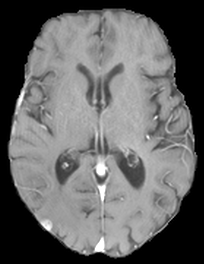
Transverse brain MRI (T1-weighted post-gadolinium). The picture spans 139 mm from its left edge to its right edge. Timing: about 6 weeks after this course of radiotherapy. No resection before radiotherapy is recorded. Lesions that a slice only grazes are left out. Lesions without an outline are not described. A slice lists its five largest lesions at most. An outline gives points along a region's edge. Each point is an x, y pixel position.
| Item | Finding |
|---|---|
| Lesion 1 | enhancing nodule at the surface of the right parieto-occipital region, 8 × 7 mm; outline (46, 218) (54, 222) (50, 231) (42, 226) |